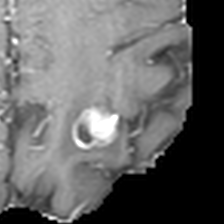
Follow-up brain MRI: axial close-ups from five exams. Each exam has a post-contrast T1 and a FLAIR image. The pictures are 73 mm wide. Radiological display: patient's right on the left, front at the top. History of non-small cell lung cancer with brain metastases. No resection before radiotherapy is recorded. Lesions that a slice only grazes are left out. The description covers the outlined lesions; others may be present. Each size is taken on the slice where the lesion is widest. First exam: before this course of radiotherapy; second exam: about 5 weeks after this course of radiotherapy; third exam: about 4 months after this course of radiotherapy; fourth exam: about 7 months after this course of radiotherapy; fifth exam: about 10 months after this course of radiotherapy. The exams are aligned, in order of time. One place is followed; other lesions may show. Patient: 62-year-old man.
First exam: 18 × 14 mm, 2.2 mL.
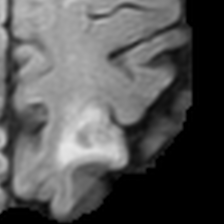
First exam, FLAIR: edema 26 × 23 mm at this level, 13 mL in all.
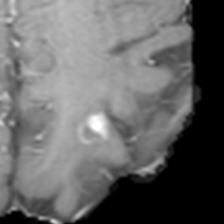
Second exam: 13 × 11 mm, 1.0 mL.
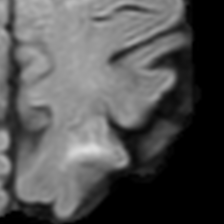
Second exam, FLAIR: edema 17 × 9 mm at this level, 2.1 mL in all.
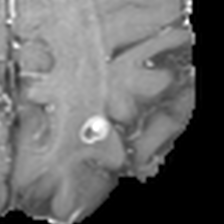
Third exam: 12 × 9 mm, 0.54 mL.
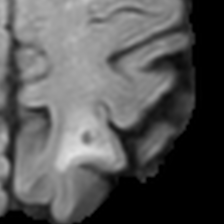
Third exam, FLAIR: edema 22 × 17 mm at this level, 3.4 mL in all.
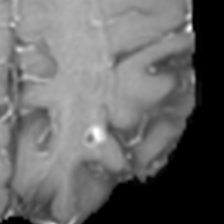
Fourth exam: 10 × 6 mm, 0.34 mL.
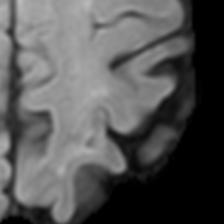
Fourth exam, FLAIR: edema 9 × 8 mm at this level, 1.9 mL in all.
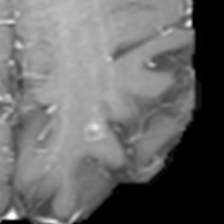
Fifth exam: 8 × 6 mm, 0.20 mL, faint.
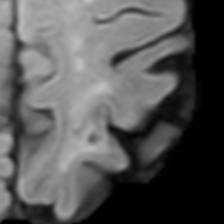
Fifth exam, FLAIR: edema 17 × 9 mm at this level, 1.1 mL in all.
{"lesion": "metastasis in the left parietal lobe", "second exam": "decreased from 18 to 13 mm", "third exam": "measures 12 mm, previously 13 mm (volume 1.0 to 0.54 mL)", "fourth exam": "measures 10 mm, previously 12 mm (volume 0.54 to 0.34 mL)", "fifth exam": "measures 8 mm, previously 10 mm (volume 0.34 to 0.20 mL)", "edema": "decreased, 13 to 1.1 mL"}